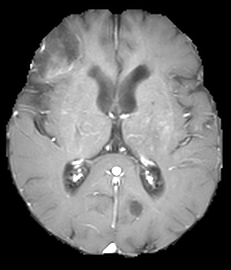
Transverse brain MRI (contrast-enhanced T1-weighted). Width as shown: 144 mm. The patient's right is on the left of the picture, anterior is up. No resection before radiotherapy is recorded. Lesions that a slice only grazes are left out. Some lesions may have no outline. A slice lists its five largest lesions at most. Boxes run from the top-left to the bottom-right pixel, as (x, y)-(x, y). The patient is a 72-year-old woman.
A lesion in the right frontal lobe measures 42 × 26 mm. Position: box (30, 22)-(81, 82). There is a metastatic lesion in the left parieto-occipital region, measuring 12 × 11 mm. In the picture: box (128, 199)-(144, 218).